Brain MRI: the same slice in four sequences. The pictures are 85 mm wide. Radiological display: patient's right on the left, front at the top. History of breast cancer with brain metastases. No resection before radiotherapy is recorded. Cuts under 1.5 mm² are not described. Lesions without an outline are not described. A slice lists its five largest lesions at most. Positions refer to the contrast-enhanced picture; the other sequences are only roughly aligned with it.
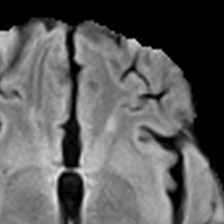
T2 FLAIR image.
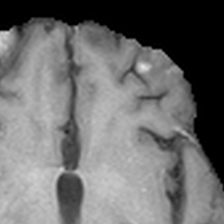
Contrast-enhanced T1-weighted image.
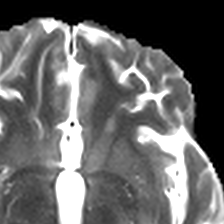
T2-weighted image.
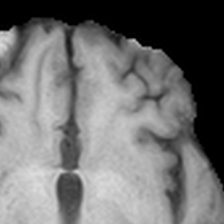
Pre-contrast T1-weighted image.
A metastasis, 6 × 5 mm, lies at the surface of the left frontal lobe. No surrounding edema is seen on this slice.